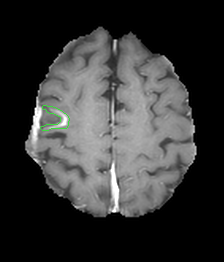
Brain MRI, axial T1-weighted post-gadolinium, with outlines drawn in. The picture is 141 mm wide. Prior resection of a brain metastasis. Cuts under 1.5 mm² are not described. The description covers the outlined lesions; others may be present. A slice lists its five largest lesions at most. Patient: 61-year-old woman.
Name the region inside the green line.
There is enhancing tissue at the site of surgery over the right frontoparietal region, measuring 20 mm long and up to 5 mm thick.